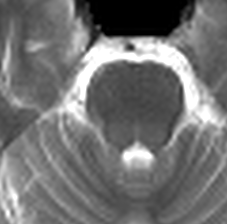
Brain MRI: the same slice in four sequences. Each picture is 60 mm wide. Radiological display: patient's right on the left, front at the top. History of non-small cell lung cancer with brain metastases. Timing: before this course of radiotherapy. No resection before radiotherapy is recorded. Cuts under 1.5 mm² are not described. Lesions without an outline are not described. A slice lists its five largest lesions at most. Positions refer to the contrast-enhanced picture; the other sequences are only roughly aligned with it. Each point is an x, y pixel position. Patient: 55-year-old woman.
T2-weighted image.
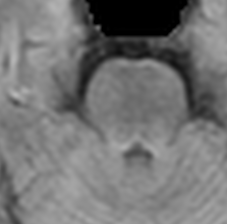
T2 FLAIR image.
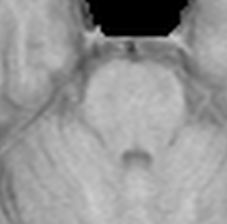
Pre-contrast T1-weighted image.
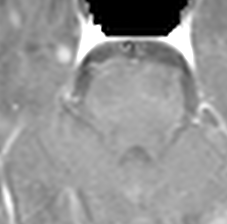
Contrast-enhanced T1-weighted image.
{"lesion 1": "enhancing metastasis in the right temporal lobe, 5 × 4 mm, no edema outlined; (62, 53)"}